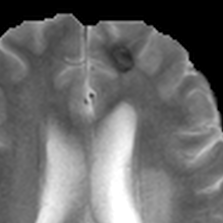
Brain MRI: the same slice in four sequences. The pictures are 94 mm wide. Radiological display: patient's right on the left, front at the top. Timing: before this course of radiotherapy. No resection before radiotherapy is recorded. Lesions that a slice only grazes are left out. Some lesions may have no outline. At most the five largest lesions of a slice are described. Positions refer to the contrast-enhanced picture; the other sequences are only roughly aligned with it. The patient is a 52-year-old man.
T2-weighted image.
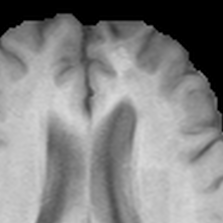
Pre-contrast T1-weighted image.
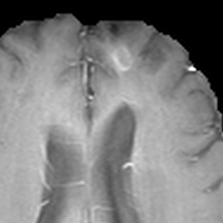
T1-weighted post-gadolinium image.
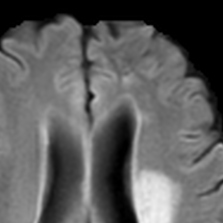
T2 FLAIR image.
In the left frontal lobe there is a metastasis, 13 × 9 mm. Its center does not enhance, in keeping with necrosis.